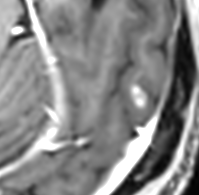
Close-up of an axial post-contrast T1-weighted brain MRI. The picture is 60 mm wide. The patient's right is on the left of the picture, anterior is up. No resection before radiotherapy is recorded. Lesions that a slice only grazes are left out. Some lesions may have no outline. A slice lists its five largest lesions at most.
- There is an enhancing metastasis in the left temporal lobe, measuring 8 × 6 mm.